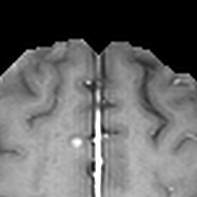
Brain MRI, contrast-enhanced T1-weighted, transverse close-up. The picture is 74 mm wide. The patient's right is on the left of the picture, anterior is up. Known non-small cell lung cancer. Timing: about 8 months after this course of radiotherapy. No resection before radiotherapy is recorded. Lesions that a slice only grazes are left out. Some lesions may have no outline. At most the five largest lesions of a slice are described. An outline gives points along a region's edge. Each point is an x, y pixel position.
Findings: An enhancing lesion in the right frontal lobe measures 5 × 4 mm. Position: outline (74, 136) (84, 139) (82, 147) (75, 149) (70, 145).
Impression: Metastasis in the right frontal lobe.